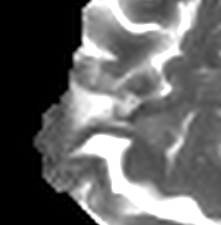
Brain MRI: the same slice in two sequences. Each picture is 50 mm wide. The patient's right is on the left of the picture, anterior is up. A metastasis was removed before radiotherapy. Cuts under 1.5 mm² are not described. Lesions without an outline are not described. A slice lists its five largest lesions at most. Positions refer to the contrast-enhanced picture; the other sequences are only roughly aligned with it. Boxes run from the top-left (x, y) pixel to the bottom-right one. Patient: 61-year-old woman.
T2-weighted image.
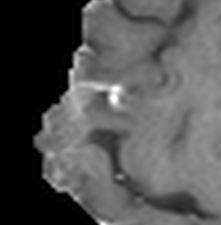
Post-contrast T1-weighted image.
{"lesion 1": "enhancing tissue at the operated site in the right frontal region, 8 × 5 mm; box (104, 82) to (126, 115)"}